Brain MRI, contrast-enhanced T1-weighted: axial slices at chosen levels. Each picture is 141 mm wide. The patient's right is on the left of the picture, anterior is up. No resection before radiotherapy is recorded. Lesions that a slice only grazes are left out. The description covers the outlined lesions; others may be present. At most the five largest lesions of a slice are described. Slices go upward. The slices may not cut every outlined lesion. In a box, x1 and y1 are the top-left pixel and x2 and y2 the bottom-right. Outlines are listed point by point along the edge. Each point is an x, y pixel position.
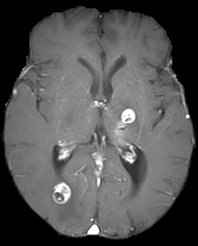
Slice 1: Metastatic lesion in the right parieto-occipital region, 17 × 14 mm, box x1=52 y1=182 x2=71 y2=206; metastatic lesion in the left deep gray matter, 13 × 11 mm, box x1=121 y1=108 x2=136 y2=123.
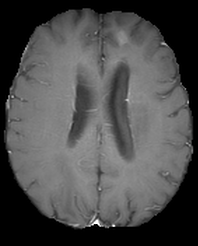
Slice 2: Faint lesion in the left frontal lobe, 10 × 8 mm, box x1=117 y1=31 x2=127 y2=45.
Findings: Three metastases are outlined on this exam, with a total volume of 3.9 mL. The largest by volume, 17 × 14 mm, is in the right parieto-occipital region.
Impression: Multiple brain metastases.